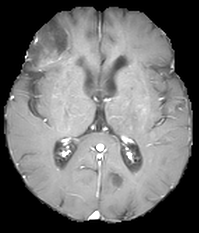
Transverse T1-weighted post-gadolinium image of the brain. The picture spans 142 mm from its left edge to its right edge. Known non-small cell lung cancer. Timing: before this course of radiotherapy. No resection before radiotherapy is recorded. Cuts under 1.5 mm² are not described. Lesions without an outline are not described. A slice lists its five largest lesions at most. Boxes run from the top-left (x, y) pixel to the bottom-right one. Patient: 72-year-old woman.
- A poorly enhancing lesion in the right frontal lobe measures 45 × 27 mm. Location in the picture: box (24, 17) to (70, 71).
- A lesion in the left parieto-occipital region measures 12 × 11 mm. Location in the picture: box (110, 173) to (124, 190).